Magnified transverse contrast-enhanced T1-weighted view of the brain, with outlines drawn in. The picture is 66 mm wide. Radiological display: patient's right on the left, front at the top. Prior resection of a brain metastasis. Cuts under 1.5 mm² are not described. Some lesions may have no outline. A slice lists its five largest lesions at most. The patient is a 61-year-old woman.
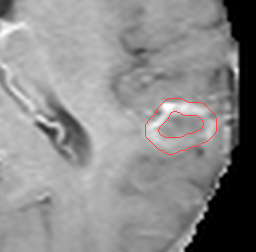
Red: tumor.
Enhancing tissue at the site of surgery, 19 × 14 mm, lies in the left temporoparietal region.